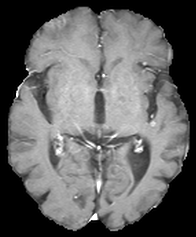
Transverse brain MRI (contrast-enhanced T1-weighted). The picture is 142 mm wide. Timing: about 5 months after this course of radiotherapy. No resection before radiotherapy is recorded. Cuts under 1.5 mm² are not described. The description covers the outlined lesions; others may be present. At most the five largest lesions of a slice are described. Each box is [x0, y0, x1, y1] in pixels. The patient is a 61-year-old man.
A faint lesion in the left temporo-insular region measures 6 × 6 mm. Position: box [150, 121, 157, 128].